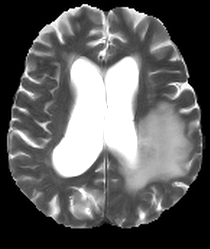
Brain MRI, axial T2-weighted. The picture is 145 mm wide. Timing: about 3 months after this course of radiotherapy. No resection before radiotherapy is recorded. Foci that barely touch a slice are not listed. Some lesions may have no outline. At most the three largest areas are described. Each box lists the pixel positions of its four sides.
Findings: A lesion of 20 × 17 mm in the left frontoparietal region has surrounding bright signal, in keeping with edema, over 73 × 60 mm. Extent of the bright signal: box left=107, top=99, right=194, bottom=198.
Impression: Perilesional edema or treatment change.